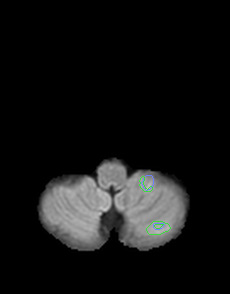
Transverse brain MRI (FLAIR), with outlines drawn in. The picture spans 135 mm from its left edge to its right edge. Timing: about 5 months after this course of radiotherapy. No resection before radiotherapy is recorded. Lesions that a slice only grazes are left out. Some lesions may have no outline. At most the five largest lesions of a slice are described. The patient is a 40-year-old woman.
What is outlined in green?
Edema, covering 0.8 cm² of this slice.
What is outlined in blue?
A lesion, 9 × 6 mm, lies in the left cerebellar hemisphere. A lesion in the left cerebellar hemisphere measures 6 × 4 mm.